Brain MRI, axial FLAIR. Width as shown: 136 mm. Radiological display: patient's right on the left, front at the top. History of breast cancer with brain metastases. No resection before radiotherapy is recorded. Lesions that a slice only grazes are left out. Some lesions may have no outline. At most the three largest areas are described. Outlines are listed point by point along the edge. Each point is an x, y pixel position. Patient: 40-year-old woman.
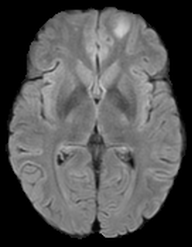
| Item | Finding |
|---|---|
| Edema 1 | 20 × 14 mm in the left frontal lobe; outline (125, 14) (130, 17) (132, 29) (122, 40) (117, 40) (112, 34) (112, 25) (115, 21) (120, 23) |